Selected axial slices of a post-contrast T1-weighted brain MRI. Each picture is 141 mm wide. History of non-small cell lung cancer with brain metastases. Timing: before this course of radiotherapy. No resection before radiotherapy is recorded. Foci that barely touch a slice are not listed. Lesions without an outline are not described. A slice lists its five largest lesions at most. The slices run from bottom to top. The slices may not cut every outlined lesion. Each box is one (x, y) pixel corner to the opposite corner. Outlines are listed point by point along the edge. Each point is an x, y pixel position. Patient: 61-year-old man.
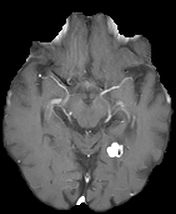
Slice 1: Metastatic lesion in the left cerebral hemisphere, 16 × 13 mm, (115, 150).
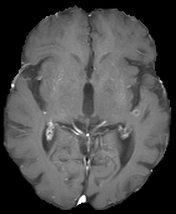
Slice 2: Lesion in the left temporo-insular region, 7 × 7 mm, (136, 112).
- Number of metastases: two; total tumor volume 2.0 mL.
- The largest by volume lies in the left cerebral hemisphere and measures 16 × 13 mm.